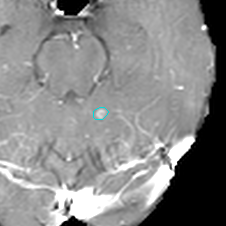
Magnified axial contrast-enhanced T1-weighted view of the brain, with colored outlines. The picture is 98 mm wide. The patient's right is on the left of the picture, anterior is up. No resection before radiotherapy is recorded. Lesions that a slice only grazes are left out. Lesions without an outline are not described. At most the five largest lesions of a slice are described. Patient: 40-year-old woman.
Cyan: tumor.
- A metastasis, 7 × 5 mm, lies in the left posterior fossa.